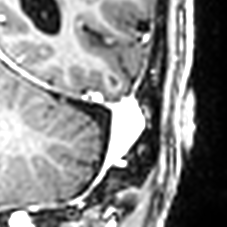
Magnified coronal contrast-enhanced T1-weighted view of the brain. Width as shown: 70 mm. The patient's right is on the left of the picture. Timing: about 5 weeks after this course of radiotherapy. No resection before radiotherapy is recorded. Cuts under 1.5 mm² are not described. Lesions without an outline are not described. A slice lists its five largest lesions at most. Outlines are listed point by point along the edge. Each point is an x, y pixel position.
A ring-enhancing lesion, 8 × 7 mm, lies in the left temporal lobe. A necrotic, non-enhancing core lies within it. In the picture: outline 104,73 114,73 121,77 124,83 121,92 104,92 105,82 102,78.